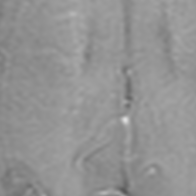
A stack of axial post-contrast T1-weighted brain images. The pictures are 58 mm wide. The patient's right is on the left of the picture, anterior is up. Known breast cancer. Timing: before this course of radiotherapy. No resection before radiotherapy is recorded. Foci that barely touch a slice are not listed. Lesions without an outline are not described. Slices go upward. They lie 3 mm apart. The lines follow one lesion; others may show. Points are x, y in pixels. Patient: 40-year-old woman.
Slice 1: the lesion has no outline here.
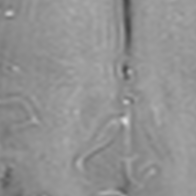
Slice 2: 7 × 6 mm, faint, (86, 127).
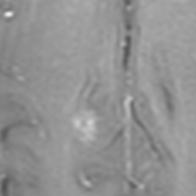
Slice 3: 11 × 10 mm, faint, (86, 125).
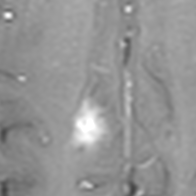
Slice 4: 14 × 12 mm, (87, 124).
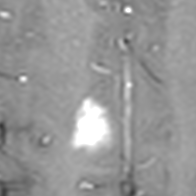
Slice 5: 19 × 16 mm, (96, 129).
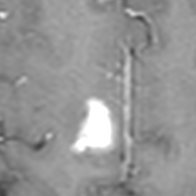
Slice 6: 19 × 17 mm, (96, 133).
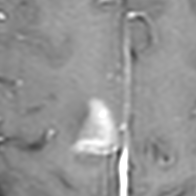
Slice 7: 18 × 13 mm, (100, 136).
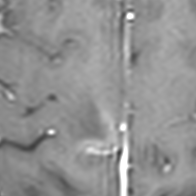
Slice 8: 18 × 12 mm, faint, (90, 147).
There is an enhancing metastasis in the right frontoparietal region. It measures 19 × 17 mm in the axial plane and 19 mm in total height, with a volume of 2.6 mL.